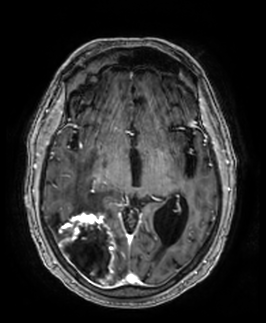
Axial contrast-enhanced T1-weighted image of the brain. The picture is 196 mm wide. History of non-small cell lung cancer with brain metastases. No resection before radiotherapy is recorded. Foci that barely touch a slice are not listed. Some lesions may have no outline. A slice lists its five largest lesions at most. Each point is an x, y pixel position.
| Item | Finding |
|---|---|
| Lesion 1 | centrally necrotic metastasis in the right cerebral hemisphere, 60 × 42 mm, partly non-enhancing; (89, 246) |